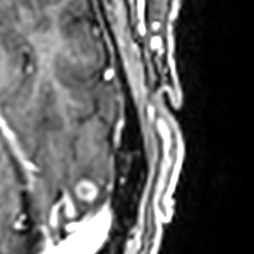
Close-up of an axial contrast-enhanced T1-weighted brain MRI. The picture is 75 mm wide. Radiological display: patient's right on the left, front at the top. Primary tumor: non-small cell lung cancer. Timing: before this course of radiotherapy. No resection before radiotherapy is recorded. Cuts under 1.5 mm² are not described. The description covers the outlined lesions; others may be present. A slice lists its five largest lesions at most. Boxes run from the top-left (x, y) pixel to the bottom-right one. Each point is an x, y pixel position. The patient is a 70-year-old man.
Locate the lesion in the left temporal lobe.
Box (73, 178) to (101, 205).
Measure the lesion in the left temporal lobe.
About 10 × 8 mm.
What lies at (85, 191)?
There is an enhancing lesion in the left temporal lobe, measuring 10 × 8 mm.